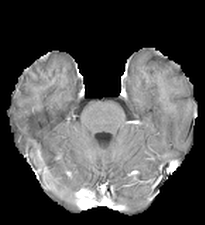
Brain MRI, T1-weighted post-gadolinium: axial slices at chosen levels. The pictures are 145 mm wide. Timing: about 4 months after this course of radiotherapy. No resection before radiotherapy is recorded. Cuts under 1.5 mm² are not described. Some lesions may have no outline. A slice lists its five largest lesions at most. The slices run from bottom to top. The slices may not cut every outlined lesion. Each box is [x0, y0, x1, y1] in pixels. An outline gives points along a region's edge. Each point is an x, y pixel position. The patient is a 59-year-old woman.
Slice 1: Enhancing lesion near the tentorium on the right, 6 × 5 mm, box [66, 171, 72, 178].
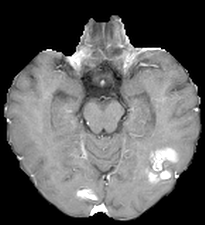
Slice 2: Metastatic lesion in the left temporo-occipital region, 17 × 13 mm, box [151, 152, 169, 174].
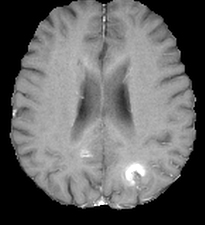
Slice 3: Enhancing nodule in the right parietal lobe, 11 × 8 mm, box [79, 148, 94, 158].
Findings: The exam shows three outlined metastases, 1.2 mL in all. The largest by volume lies in the left temporo-occipital region and measures 17 × 13 mm.
Impression: Multiple brain metastases.